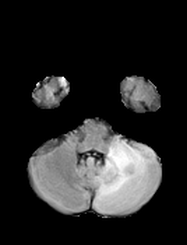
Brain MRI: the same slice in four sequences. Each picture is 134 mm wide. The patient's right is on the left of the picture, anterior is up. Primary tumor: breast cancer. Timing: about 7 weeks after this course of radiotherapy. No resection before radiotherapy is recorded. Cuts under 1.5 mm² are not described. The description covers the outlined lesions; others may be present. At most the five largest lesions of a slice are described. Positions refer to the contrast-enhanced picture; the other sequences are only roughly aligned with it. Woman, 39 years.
FLAIR image.
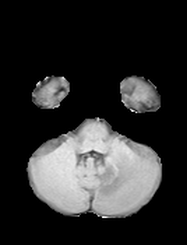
Unenhanced T1-weighted image.
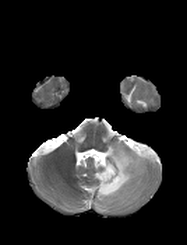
T2-weighted image.
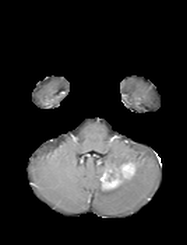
Contrast-enhanced T1-weighted image.
There is an enhancing mass in the left cerebellar hemisphere, measuring 33 × 20 mm. It is partly non-enhancing, probably from necrosis. Surrounding edema measures 59 × 44 mm on this slice.